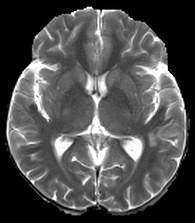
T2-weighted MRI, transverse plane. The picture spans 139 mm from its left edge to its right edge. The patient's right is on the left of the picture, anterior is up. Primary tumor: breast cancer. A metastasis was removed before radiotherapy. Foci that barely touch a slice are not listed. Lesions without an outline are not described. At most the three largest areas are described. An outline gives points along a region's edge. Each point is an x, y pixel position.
An area of bright signal 11 × 8 mm across, edema or treatment change, touches no outlined lesion on this slice. Extent of the bright signal: outline (149, 133) (155, 133) (157, 137) (157, 143) (158, 144) (157, 147) (150, 146) (148, 137). An area of bright signal 11 × 3 mm across, edema or treatment change, touches no outlined lesion on this slice. Extent of the bright signal: outline (169, 133) (177, 133) (177, 135) (172, 137) (163, 137) (162, 135).